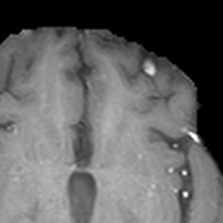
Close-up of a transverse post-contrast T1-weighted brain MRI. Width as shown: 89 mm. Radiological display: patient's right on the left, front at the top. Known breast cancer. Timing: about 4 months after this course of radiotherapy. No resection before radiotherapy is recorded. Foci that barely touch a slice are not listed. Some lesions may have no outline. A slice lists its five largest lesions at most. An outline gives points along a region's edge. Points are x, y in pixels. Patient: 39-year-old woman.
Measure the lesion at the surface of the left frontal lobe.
About 8 × 6 mm.
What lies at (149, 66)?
At the surface of the left frontal lobe there is a metastasis, 8 × 6 mm.
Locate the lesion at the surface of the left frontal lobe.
Outline 146,58 157,65 157,74 152,78 141,69.